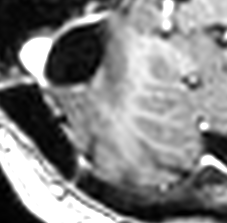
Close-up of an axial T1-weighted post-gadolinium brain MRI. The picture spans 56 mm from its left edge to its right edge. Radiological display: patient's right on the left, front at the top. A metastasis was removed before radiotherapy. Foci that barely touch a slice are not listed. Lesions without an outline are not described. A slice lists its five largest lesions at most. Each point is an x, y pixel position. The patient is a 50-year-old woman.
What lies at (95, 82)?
At the surface of the right cerebellar hemisphere there is enhancing tissue at the operated site, 5 × 3 mm.